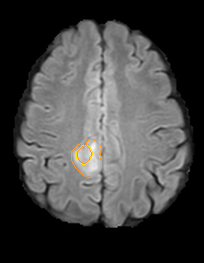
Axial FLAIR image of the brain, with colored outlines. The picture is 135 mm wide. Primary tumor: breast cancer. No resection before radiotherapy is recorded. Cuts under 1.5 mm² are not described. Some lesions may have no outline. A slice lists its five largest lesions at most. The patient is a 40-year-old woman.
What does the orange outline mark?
FLAIR-bright signal (edema or treatment change), covering 2.7 cm² of this slice.
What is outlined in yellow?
A metastasis, 12 × 10 mm, lies in the right frontoparietal region.